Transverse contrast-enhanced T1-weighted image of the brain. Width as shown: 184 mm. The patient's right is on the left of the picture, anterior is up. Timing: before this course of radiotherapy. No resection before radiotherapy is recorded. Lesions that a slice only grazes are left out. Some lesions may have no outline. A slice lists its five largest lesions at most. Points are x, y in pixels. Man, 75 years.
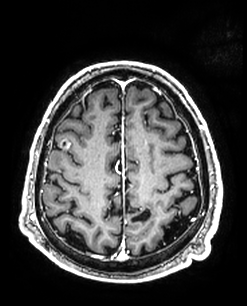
- There is an enhancing lesion in the right frontal lobe, measuring 10 × 10 mm. It is partly non-enhancing, probably from necrosis. Location in the picture: (65, 144).